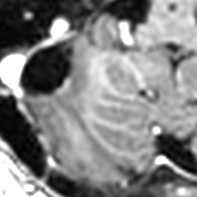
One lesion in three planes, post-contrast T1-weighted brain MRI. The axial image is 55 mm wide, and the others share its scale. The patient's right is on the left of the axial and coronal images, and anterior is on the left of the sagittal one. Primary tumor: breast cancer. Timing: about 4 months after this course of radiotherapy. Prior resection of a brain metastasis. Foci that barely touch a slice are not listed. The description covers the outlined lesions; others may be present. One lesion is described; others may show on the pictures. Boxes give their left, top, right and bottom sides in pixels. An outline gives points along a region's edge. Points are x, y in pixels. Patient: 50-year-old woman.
Axial: 6 × 3 mm, faint, outline (66, 79) (70, 80) (70, 90) (68, 93) (65, 95) (56, 94) (56, 89) (60, 87).
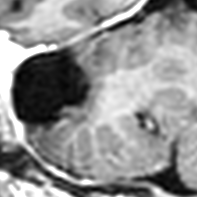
Coronal: 3 mm, box left=56, top=120, right=66, bottom=127.
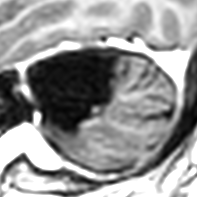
Sagittal: 4 mm, box left=82, top=120, right=97, bottom=127.
The images show enhancing tissue at the site of surgery at the surface of the right cerebellar hemisphere. Overall size: 6 × 3 mm axially, 2 mm craniocaudally; volume 0.02 mL.